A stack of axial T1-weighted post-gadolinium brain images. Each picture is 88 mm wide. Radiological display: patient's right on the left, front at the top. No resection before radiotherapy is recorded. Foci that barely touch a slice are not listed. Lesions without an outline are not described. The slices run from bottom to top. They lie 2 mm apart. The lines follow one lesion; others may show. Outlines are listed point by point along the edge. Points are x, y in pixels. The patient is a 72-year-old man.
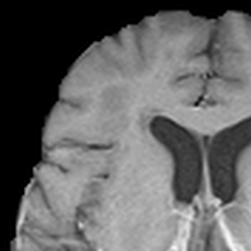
Slice 1: the lesion has no outline here.
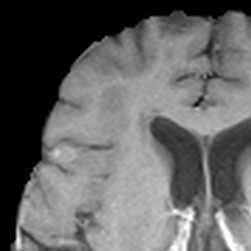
Slice 2: 10 × 7 mm, faint, outline 54,147 69,147 80,155 72,164 57,164 50,157.
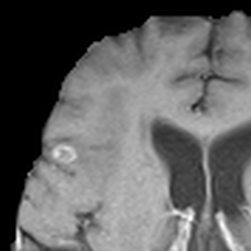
Slice 3: 9 × 8 mm, faint, outline 57,144 73,145 78,150 76,160 72,164 63,164 53,157 53,148.
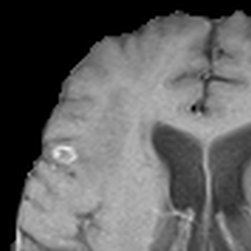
Slice 4: 10 × 7 mm, outline 57,144 69,144 76,150 78,155 72,164 60,164 49,157.
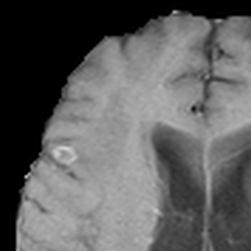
Slice 5: 10 × 7 mm, faint, outline 54,147 74,148 76,151 75,161 60,164 49,154.
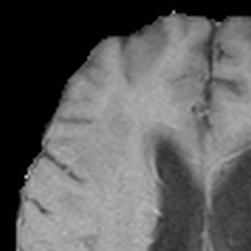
Slice 6: 8 × 7 mm, faint, outline 57,147 74,148 76,151 75,161 69,164 57,161 53,157 53,151.
- There is an enhancing lesion in the right frontal lobe.
- It measures 10 × 7 mm in the axial plane and 10 mm in total height, with a volume of 0.46 mL.